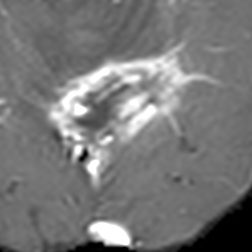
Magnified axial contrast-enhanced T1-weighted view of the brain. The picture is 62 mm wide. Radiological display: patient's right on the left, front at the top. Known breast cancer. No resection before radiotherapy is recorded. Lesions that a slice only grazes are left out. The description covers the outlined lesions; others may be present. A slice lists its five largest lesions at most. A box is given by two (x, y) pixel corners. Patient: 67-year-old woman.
{"lesion 1": "metastasis on both sides of the midline, 42 × 29 mm, necrotic center; box (47, 47)-(195, 193)"}